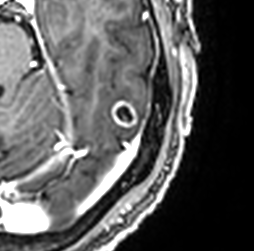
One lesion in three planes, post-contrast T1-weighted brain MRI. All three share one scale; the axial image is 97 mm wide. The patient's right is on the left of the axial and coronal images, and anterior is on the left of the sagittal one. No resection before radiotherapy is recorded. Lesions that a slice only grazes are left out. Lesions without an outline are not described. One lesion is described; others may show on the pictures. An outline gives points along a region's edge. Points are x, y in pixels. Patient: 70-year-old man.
Axial: 13 × 11 mm, outline 119,98 131,101 140,114 139,126 132,130 117,127 109,116 109,107.
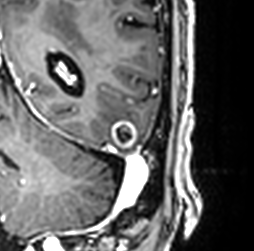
Coronal: 13 × 12 mm, outline 119,119 128,119 137,125 140,140 132,148 117,148 109,137 109,128.
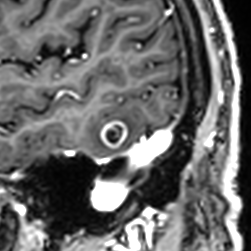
Sagittal: 12 × 11 mm, outline 111,119 120,119 130,128 130,137 119,148 107,148 98,136 102,124.
Findings: The images show a metastasis in the left temporal lobe. It measures 13 × 11 mm in the axial plane and 11 mm in total height, with a volume of 0.78 mL. The non-enhancing core makes up 17% of its volume.